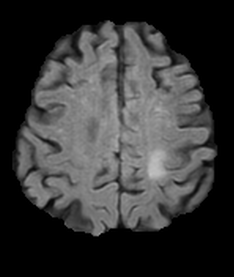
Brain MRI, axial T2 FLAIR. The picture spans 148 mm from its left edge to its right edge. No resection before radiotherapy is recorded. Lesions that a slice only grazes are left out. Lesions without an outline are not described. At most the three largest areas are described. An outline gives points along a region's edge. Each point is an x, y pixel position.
Edema of 23 × 18 mm surrounds a 10 × 8 mm lesion in the left frontoparietal region. Extent of the bright signal: outline 158,147 166,151 169,156 169,161 165,162 161,158 157,158 153,161 153,165 157,168 166,168 169,171 169,175 166,179 152,183 146,177 145,169 142,163 146,152 150,148.